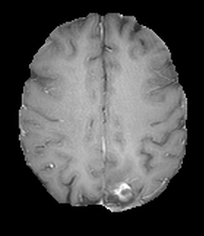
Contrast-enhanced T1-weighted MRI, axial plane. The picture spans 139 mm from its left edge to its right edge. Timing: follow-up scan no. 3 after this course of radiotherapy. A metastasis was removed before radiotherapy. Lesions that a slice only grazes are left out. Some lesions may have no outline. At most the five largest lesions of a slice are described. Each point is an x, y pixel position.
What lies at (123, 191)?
There is enhancing tissue at the site of surgery in the left parietal lobe, measuring 15 × 14 mm.
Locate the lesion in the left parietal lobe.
(123, 191).